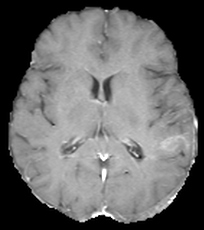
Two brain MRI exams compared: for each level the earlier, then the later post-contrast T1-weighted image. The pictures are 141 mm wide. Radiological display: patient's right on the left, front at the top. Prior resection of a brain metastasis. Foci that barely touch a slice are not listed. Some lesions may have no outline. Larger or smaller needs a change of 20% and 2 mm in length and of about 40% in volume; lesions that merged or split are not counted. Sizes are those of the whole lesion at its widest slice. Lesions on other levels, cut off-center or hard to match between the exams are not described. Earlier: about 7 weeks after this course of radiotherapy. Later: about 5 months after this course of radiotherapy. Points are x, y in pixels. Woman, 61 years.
Level 1, earlier: enhancing tissue at the operated site in the left temporoparietal region, 18 mm, faint.
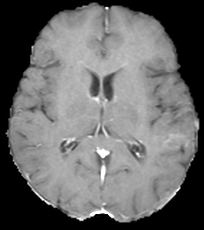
Level 1, later: the enhancing tissue at the operated site in the left temporoparietal region has a volume of 1.3 mL, previously 0.78 mL.
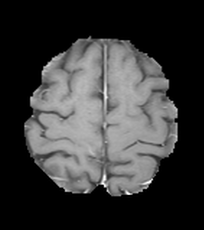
Level 2, earlier: lesion at the surface of the right frontoparietal region, 7 mm, faint, (91, 149).
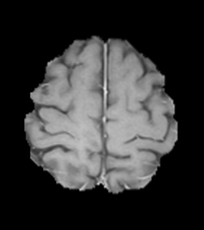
Level 2, later: the lesion at the surface of the right frontoparietal region is no longer outlined (previously 7 mm).
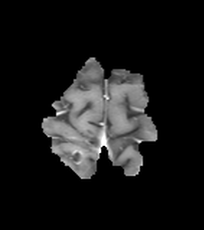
Level 3, earlier: lesion in the right frontoparietal region, 12 mm, faint.
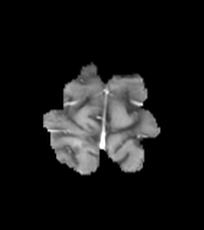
Level 3, later: the lesion in the right frontoparietal region measures 13 mm against 12 mm before (volume 0.38 to 0.39 mL).
{"outlined metastases apart from tissue at the site of surgery": "2 earlier, 1 later", "their volume": "0.58 to 0.39 mL", "changes": "one no longer outlined"}